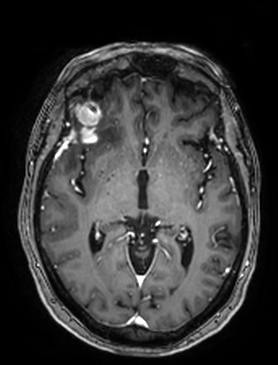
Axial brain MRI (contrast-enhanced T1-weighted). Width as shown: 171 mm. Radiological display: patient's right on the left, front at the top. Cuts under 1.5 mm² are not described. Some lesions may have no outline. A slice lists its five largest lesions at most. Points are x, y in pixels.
Findings: In the right frontotemporal region there is an enhancing metastasis, 28 × 17 mm. Location in the picture: (88, 113).
Impression: Enhancing lesion in the right frontotemporal region.